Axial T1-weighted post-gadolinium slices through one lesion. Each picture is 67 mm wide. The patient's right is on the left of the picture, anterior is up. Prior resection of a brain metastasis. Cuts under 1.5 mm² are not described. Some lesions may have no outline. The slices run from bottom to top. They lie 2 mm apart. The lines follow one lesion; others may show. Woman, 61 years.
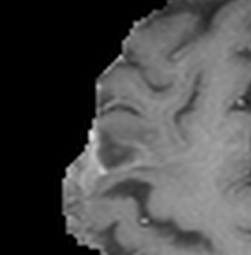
Slice 1: the lesion has no outline here.
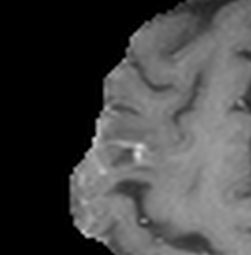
Slice 2: 6 × 5 mm.
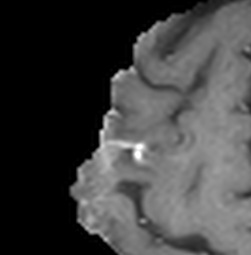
Slice 3: 8 × 5 mm.
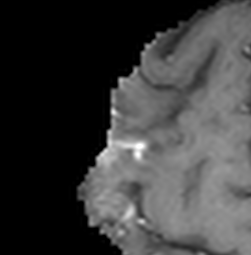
Slice 4: 7 × 5 mm.
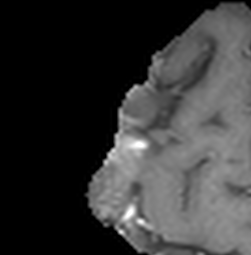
Slice 5: 5 mm.
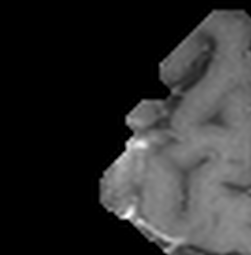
Slice 6: 3 mm.
- The images show enhancing tissue at the site of surgery in the right frontal region.
- It measures 8 × 5 mm in the axial plane and 9 mm in total height, with a volume of 0.17 mL.